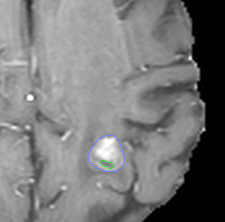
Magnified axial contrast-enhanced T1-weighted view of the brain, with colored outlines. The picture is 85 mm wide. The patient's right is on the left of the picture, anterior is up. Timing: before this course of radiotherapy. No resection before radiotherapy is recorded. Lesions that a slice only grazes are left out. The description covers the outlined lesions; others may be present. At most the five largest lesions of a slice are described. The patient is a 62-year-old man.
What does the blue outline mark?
A metastasis in the left parietal lobe measures 14 × 14 mm. It is partly non-enhancing, probably from necrosis.
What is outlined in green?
The necrotic core, 5 × 2 mm.